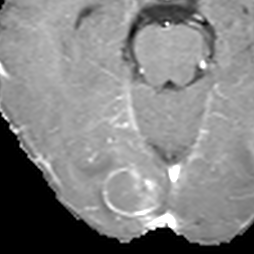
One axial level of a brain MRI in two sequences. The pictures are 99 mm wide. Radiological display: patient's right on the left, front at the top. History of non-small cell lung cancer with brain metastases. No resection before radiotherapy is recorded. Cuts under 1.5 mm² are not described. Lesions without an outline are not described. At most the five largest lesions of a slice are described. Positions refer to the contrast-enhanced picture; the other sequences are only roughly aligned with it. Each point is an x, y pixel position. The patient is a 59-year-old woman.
Post-contrast T1-weighted image.
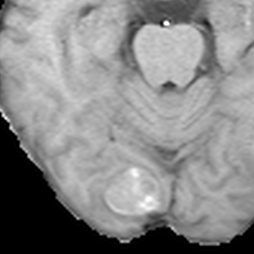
Unenhanced T1-weighted image.
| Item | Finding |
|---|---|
| Lesion 1 | enhancing mass near the tentorium on the right, 25 × 20 mm, necrotic center; (126, 191) |
| Lesion 2 | lesion in the left cerebral hemisphere, 7 × 3 mm in the part shown, faint; (251, 142) |